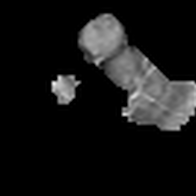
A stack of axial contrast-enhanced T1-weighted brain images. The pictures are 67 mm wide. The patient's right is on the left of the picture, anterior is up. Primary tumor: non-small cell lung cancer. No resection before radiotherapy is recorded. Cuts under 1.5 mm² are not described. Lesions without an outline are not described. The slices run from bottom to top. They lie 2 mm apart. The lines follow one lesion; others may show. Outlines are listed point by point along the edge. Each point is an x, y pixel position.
Slice 1: the lesion has no outline here.
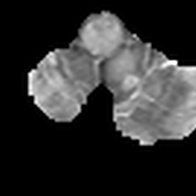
Slice 2: 7 × 5 mm, outline (126, 75) (135, 75) (139, 78) (139, 84) (132, 90) (123, 90) (120, 87).
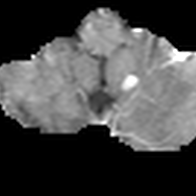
Slice 3: 7 × 5 mm, outline (126, 75) (135, 75) (139, 78) (139, 84) (132, 90) (122, 89) (122, 82).
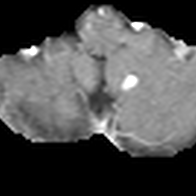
Slice 4: 8 × 6 mm, outline (129, 72) (138, 75) (140, 81) (131, 92) (124, 93) (119, 89) (119, 82).
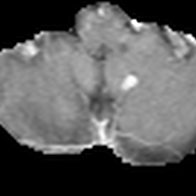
Slice 5: 7 × 5 mm, outline (126, 74) (137, 76) (140, 84) (123, 91) (119, 84).
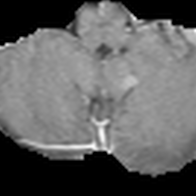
Slice 6: 7 × 4 mm, faint, outline (129, 75) (137, 76) (140, 83) (124, 91) (122, 82).
Findings: There is an enhancing lesion in the left medial cerebellum. It measures 8 × 6 mm in the axial plane and 9 mm in total height, with a volume of 0.24 mL.